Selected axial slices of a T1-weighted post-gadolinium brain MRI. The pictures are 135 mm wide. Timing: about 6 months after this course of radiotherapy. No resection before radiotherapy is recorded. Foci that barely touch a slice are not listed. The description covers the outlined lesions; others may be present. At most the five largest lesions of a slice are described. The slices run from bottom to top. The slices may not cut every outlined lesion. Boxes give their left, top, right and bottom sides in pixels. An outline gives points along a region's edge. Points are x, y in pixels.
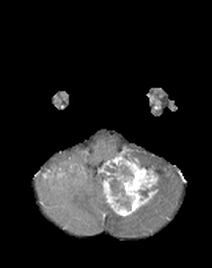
Slice 1: Metastasis in the left cerebellar hemisphere, 42 × 38 mm, (127, 186).
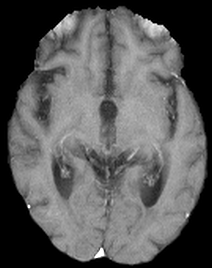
Slice 2: Enhancing metastasis at the surface of the left frontal lobe, 9 × 5 mm, (151, 33).
Two metastases are outlined on this exam, with a total volume of 25 mL. The largest by volume, 42 × 38 mm, is in the left cerebellar hemisphere. Supratentorial: one; infratentorial: one.